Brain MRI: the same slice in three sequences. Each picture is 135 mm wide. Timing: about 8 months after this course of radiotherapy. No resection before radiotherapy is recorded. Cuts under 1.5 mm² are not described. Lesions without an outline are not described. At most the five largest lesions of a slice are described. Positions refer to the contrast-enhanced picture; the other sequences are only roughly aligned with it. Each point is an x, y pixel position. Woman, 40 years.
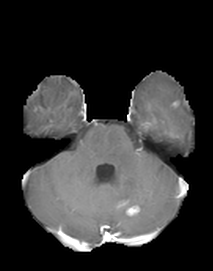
Post-contrast T1-weighted image.
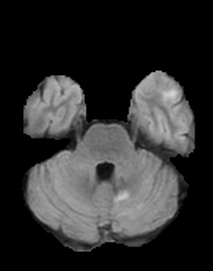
FLAIR image.
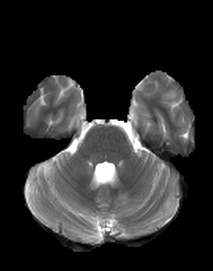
T2-weighted image.
- Three lesions are outlined on this slice.
- A poorly enhancing lesion in the left cerebellar hemisphere measures 7 × 5 mm. T2/FLAIR-bright signal of 10 × 6 mm, in keeping with edema, is outlined beside it. In the picture: (123, 203).
- An enhancing metastasis in the left cerebellar hemisphere measures 10 × 6 mm. In the picture: (133, 210).
- A lesion in the left temporal lobe measures 9 × 5 mm. It barely stands out from the surrounding brain here. Location in the picture: (176, 103).